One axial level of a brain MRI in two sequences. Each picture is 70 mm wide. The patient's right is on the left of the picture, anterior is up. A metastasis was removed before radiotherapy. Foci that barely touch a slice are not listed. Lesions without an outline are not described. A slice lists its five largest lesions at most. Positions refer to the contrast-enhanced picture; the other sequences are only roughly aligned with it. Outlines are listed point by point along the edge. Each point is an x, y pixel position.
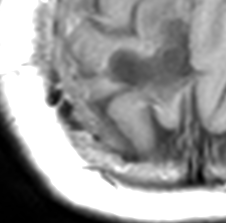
Unenhanced T1-weighted image.
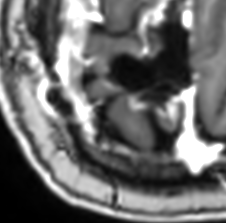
Contrast-enhanced T1-weighted image.
At the surface of the right frontoparietal region there is outlined tissue at the operated site, 5 × 3 mm. It is faint on this slice. Location in the picture: outline 106,79 115,83 119,91 109,92 105,87. There is enhancing tissue at the site of surgery over the right frontoparietal region, measuring 41 mm from end to end in three parts in the part shown. In the picture: parts at outline 127,95 135,95 140,101 149,102 150,107 142,112 133,112 130,104 125,101 and outline 156,0 169,1 163,14 163,21 158,25 150,25 146,31 151,41 150,53 146,57 139,57 137,53 142,46 140,18 156,3 and outline 173,95 183,95 186,100 180,105 176,130 168,131 157,121 156,113.